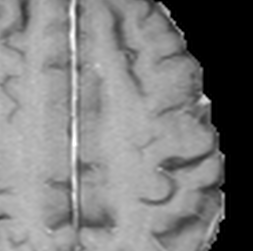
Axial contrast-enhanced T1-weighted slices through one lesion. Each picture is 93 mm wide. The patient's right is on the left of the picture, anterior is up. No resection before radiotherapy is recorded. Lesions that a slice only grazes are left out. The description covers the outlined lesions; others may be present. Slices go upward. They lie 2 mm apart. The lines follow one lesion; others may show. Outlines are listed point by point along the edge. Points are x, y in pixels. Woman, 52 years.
Slice 1: the lesion has no outline here.
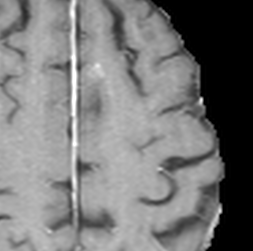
Slice 2: 6 × 6 mm, faint, outline 93,63 100,65 105,73 98,82 91,80 86,75.
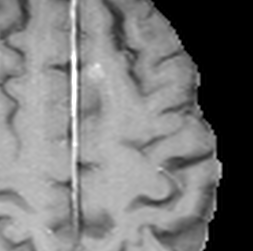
Slice 3: 6 × 6 mm, faint, outline 93,64 101,64 105,68 103,77 93,78 89,75 89,68.
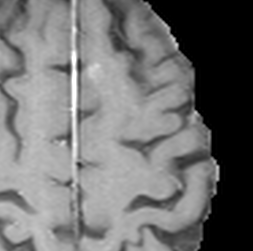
Slice 4: 7 × 6 mm, faint, outline 92,62 97,62 102,67 104,76 94,81 89,77 89,65.
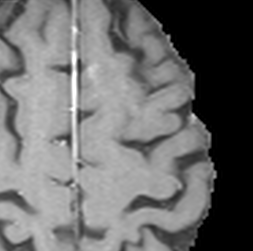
Slice 5: 6 × 5 mm, faint, outline 97,64 102,67 103,73 99,78 93,78 89,75 89,68.
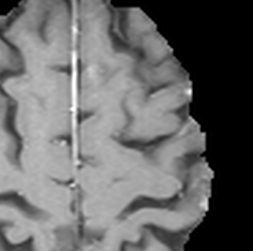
Slice 6: 8 × 5 mm, faint, outline 92,62 96,62 100,68 102,79 100,84 94,84 89,80 89,65.
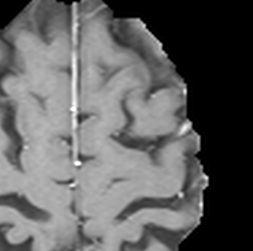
Slice 7: the lesion has no outline here.
The images show an enhancing nodule in the left frontal lobe. It measures 8 × 5 mm in the axial plane and 11 mm in total height, with a volume of 0.28 mL.